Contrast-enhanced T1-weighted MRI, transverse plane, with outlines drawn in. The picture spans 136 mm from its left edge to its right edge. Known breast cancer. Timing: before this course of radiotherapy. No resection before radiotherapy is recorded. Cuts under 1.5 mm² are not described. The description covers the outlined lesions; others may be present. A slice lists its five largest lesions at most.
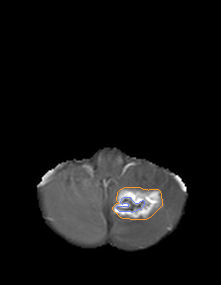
Orange: tumor; blue: necrotic core.
A metastasis, 31 × 23 mm, lies in the left cerebellar hemisphere. It has a non-enhancing center.